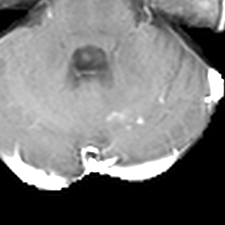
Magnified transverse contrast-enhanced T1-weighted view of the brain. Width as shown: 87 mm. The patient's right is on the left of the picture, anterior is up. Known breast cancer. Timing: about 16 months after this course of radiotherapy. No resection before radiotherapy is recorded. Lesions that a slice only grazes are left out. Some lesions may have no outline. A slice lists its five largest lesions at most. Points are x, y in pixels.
{"lesion 1": "poorly enhancing lesion in the left cerebellar hemisphere, 15 × 8 mm; (127, 118)"}